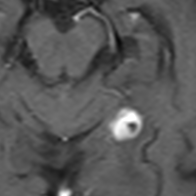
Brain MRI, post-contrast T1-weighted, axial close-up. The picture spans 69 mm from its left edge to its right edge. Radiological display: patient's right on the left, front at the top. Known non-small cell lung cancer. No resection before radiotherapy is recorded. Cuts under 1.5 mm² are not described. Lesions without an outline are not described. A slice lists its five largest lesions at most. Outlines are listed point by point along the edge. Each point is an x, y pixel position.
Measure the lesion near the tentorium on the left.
About 14 × 13 mm.
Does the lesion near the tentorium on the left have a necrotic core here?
Yes, a necrotic core is outlined in it.
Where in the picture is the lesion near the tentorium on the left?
Outline (123, 106) (139, 109) (144, 117) (140, 135) (132, 141) (117, 141) (106, 130) (107, 121).